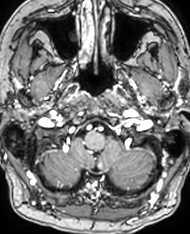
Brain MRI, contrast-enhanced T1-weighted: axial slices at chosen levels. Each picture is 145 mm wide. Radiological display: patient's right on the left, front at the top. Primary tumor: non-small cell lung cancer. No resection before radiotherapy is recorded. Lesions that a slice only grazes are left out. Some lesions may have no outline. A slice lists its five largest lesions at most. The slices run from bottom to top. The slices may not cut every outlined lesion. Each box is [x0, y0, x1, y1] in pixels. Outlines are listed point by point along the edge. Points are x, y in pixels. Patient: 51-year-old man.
Slice 1: Enhancing metastasis in the cerebellum near the midline, 5 mm, box [97, 163, 102, 169].
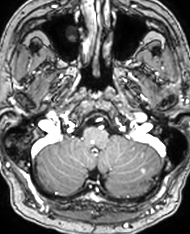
Slice 2: Enhancing lesion in the left cerebellar hemisphere, 5 × 5 mm, outline 142,167 146,170 144,175 140,172.
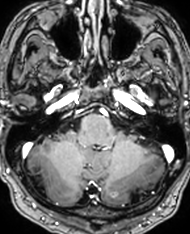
Slice 3: Enhancing metastasis in the left cerebellar hemisphere, 8 × 6 mm, outline 111,192 118,192 119,196 115,200 109,197.
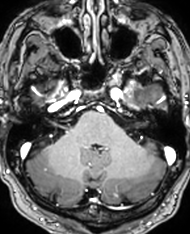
Slice 4: Faint lesion in the right cerebellar hemisphere, 4 mm, box [43, 167, 48, 172]; metastasis in the left cerebellar hemisphere, 5 × 4 mm, outline 114,192 119,195 118,198 113,197.
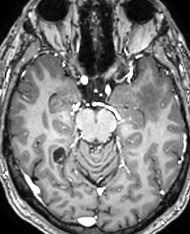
Slice 5: Lesion near the tentorium on the right, 7 × 4 mm, outline 63,156 65,158 62,162 58,163 57,162 58,158.
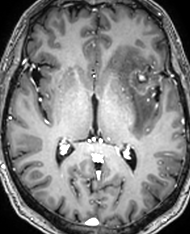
Slice 6: Poorly enhancing lesion in the left cerebral hemisphere, 24 × 22 mm, outline 134,69 151,69 158,74 156,85 145,96 134,91 128,82 128,75.
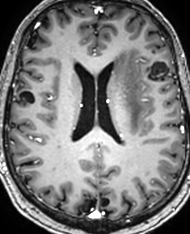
Slice 7: Largely non-enhancing lesion in the left frontal lobe, 15 × 11 mm, outline 156,63 163,63 166,68 162,77 158,79 153,79 156,75 155,74 154,74 151,77 149,76 152,71 151,70 152,66.
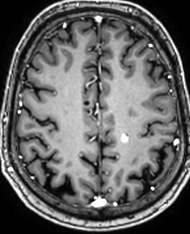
Slice 8: Metastasis in the left frontoparietal region, 9 × 7 mm, outline 122,133 125,133 129,137 128,144 124,145 121,143 121,140 119,136.
The exam shows eight outlined metastases, 6.4 mL in all. The largest by volume lies in the left cerebral hemisphere and measures 24 × 22 mm.